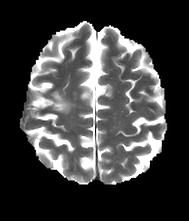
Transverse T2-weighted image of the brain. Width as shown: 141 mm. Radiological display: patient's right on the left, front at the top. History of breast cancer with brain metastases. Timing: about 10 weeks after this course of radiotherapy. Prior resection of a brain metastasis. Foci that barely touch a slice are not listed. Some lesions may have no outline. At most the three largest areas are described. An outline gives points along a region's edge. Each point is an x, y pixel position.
- Bright signal of 21 × 12 mm, edema or treatment change, lies around the site of surgery over the right frontoparietal region. Extent of the bright signal: outline (54, 90) (59, 91) (62, 99) (66, 103) (69, 101) (73, 102) (74, 107) (69, 114) (61, 112) (57, 108) (58, 102) (53, 94).